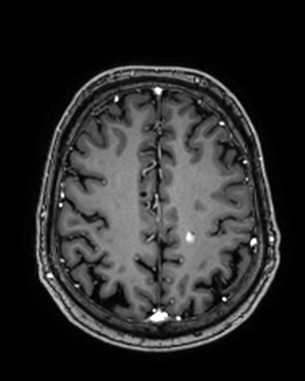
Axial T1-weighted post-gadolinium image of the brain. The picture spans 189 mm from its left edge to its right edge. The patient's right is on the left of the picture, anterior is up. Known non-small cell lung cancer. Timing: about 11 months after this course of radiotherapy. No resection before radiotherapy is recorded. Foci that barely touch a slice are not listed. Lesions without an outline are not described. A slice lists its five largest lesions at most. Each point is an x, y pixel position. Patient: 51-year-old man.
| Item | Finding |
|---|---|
| Lesion 1 | enhancing lesion in the left frontoparietal region, 10 × 7 mm; (189, 236) |